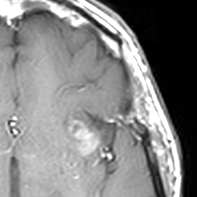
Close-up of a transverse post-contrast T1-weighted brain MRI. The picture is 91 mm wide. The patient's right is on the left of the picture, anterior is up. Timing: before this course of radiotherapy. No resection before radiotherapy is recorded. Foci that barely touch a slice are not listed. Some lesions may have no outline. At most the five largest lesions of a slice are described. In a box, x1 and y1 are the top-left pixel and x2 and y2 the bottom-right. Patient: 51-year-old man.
{"lesion 1": "enhancing lesion in the left subinsular region, 18 × 12 mm, small non-enhancing parts; box x1=68 y1=120 x2=99 y2=156"}